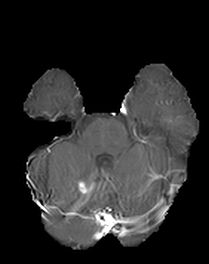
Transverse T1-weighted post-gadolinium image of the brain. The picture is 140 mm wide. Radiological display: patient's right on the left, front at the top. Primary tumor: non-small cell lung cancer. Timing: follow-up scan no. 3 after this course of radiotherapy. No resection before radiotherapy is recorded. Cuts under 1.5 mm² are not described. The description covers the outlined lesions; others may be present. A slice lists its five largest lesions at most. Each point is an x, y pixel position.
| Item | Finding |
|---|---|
| Lesion 1 | enhancing metastasis in the right cerebellar hemisphere, 11 × 7 mm; (81, 185) |